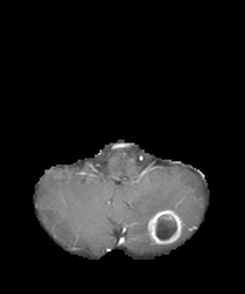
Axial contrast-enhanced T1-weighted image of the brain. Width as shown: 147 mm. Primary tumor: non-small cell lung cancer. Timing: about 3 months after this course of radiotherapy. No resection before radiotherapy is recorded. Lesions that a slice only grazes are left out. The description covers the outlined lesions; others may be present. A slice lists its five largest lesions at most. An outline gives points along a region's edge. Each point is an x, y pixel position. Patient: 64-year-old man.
- In the left cerebellar hemisphere there is an enhancing metastasis, 24 × 22 mm. A rim of enhancement surrounds a non-enhancing core. In the picture: outline (169, 208) (181, 218) (181, 236) (172, 245) (158, 246) (150, 240) (146, 225) (155, 213).